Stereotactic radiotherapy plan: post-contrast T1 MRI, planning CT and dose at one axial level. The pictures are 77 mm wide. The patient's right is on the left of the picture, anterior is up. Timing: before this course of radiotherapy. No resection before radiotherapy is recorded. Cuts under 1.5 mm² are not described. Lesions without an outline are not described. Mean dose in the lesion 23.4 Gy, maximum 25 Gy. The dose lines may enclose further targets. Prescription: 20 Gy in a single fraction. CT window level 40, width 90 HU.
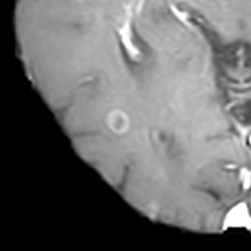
A poorly enhancing lesion in the right temporo-occipital region measures 9 × 7 mm.
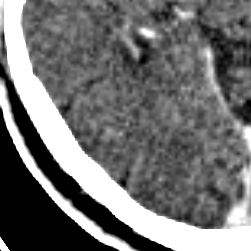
Planning CT at the same level.
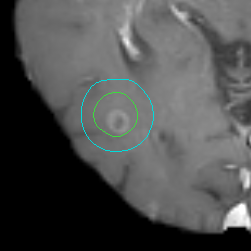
MRI with isodose lines: the green line is the prescription dose and the cyan line half of it.
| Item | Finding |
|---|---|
| Prescription line | encloses all or nearly all of the lesion on this slice |
| Covered by the prescription dose | 98% of the volume |
| Half-dose region | 23 × 22 mm |